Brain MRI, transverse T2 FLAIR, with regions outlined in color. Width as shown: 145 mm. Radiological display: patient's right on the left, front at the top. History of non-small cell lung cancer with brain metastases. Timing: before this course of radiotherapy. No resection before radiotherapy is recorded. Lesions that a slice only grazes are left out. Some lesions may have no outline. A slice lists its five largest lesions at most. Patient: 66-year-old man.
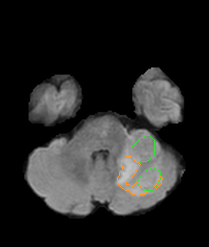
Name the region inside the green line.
A metastasis, 21 × 16 mm, lies in the left cerebellar hemisphere. A metastasis, 17 × 14 mm, lies in the left cerebellar hemisphere.
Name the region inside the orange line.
FLAIR-bright signal (edema or treatment change), covering 2.6 cm² of this slice.